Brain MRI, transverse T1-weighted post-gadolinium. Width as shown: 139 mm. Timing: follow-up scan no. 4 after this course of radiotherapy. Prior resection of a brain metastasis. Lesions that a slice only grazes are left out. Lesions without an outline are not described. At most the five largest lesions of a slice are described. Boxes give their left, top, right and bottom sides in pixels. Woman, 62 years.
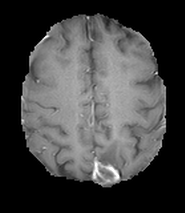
In the left parieto-occipital region there is enhancing tissue at the operated site, 26 × 17 mm. Its center does not enhance. In the picture: box left=92, top=157, right=120, bottom=185.